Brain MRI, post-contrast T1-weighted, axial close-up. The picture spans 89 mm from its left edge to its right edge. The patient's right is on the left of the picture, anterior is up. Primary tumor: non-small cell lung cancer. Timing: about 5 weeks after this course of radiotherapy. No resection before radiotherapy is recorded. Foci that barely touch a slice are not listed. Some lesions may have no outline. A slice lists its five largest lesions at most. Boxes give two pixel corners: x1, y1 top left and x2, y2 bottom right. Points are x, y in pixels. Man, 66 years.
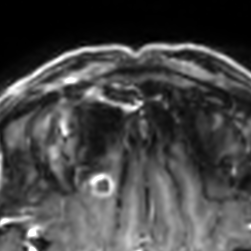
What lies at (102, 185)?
An enhancing lesion in the right frontal lobe measures 11 × 10 mm. A necrotic, non-enhancing core lies within it.
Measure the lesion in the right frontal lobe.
About 11 × 10 mm.